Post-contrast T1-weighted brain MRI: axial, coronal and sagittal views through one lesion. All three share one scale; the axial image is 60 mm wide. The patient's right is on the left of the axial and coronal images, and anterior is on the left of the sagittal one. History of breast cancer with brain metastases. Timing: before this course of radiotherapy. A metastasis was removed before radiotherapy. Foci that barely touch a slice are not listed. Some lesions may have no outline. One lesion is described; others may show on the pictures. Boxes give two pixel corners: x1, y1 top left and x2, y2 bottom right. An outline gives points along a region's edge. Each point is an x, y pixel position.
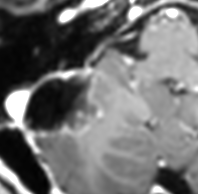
Axial: 25 mm long and up to 4 mm thick, faint, outline 92,75 97,75 101,80 101,89 96,95 104,105 101,122 83,137 66,137 62,134 43,137 40,131 49,133 59,130 64,125 78,130 87,124 94,111 84,102 84,93 90,86.
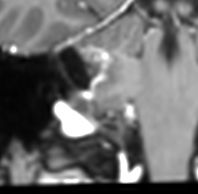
Coronal: 15 mm from end to end in two parts, parts at box x1=83 y1=48 x2=114 y2=85 and box x1=83 y1=89 x2=93 y2=94.
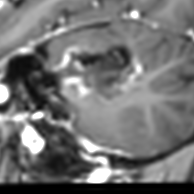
Sagittal: 26 mm from end to end in two parts, parts at outline 67,48 87,48 89,51 82,51 74,55 71,67 61,68 59,66 61,57 and outline 135,58 143,62 145,71 134,80 132,92 122,101 77,101 73,94 74,87 61,82 62,75 75,74 101,94 119,94 135,70.
{"lesion": "enhancing tissue at the site of surgery over the right cerebellar hemisphere", "size": "25 mm in the axial plane and 24 mm in height, 1.1 mL"}